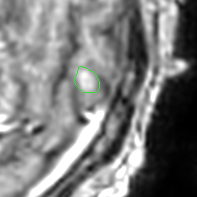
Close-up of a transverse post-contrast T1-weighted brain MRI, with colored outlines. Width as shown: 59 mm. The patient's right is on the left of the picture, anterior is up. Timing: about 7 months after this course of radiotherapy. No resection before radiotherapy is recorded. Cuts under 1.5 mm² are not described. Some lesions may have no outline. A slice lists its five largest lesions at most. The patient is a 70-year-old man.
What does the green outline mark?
An enhancing lesion, 9 × 7 mm, lies in the left temporal lobe.